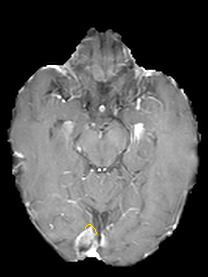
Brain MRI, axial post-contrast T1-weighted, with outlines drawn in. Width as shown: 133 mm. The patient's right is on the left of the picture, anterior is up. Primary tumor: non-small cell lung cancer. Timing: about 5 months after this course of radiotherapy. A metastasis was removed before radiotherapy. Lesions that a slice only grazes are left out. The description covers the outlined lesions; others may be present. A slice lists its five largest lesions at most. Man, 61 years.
Yellow: tumor.
{"lesion 1": "enhancing tissue at the operated site near the tentorium on the right, 8 × 5 mm"}